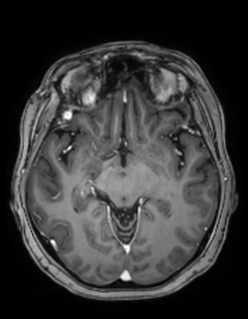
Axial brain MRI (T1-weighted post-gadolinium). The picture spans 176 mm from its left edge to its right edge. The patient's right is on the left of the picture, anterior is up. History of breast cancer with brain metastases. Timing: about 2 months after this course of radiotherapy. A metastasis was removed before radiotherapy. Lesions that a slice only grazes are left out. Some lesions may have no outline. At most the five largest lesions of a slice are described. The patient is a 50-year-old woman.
- Two lesions are outlined on this slice.
- At the surface of the right frontal region there is an enhancing nodule, 8 × 7 mm.
- A metastasis in the paramedian frontal region measures 6 × 4 mm.